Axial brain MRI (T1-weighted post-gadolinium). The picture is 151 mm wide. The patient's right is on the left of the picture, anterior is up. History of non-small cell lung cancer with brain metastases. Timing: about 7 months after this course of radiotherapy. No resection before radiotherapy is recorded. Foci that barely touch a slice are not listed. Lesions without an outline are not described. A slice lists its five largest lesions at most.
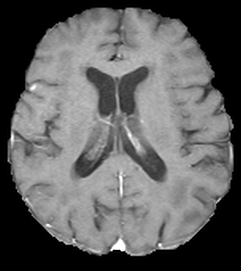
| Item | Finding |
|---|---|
| Lesion 1 | metastatic lesion in the right frontal lobe, 8 × 5 mm |